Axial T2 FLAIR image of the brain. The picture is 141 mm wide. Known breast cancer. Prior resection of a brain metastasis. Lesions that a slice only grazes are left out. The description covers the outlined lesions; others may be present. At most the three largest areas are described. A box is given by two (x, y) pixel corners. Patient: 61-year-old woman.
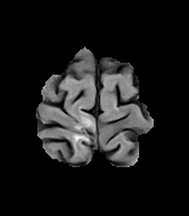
- An area of bright signal 12 × 8 mm across, edema or treatment change, touches no outlined lesion on this slice. Extent of the bright signal: box (77, 117)-(91, 130).
- Edema of 11 × 6 mm is seen at this level, with no outlined lesion in it. Extent of the bright signal: box (74, 135)-(88, 142).